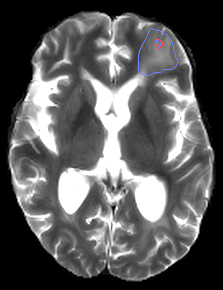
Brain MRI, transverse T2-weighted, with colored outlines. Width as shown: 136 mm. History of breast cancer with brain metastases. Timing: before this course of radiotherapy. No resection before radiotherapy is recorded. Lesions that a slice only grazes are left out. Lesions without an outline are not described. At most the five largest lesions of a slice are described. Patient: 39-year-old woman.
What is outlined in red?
A metastasis, 5 × 4 mm, lies in the left frontal lobe.
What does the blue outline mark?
T2-bright signal (edema or treatment change), covering 4.6 cm² of this slice.